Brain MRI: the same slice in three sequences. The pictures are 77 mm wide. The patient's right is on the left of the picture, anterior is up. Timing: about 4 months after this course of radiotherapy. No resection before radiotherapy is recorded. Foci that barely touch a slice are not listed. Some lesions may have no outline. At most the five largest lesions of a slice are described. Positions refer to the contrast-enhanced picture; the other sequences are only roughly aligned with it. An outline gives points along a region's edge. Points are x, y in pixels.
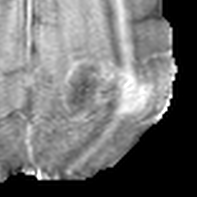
Contrast-enhanced T1-weighted image.
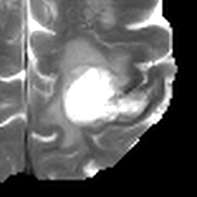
T2-weighted image.
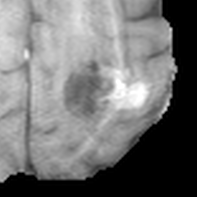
Unenhanced T1-weighted image.
There is a ring-enhancing lesion in the left frontoparietal region, measuring 37 × 25 mm. It is partly non-enhancing, probably from necrosis. Surrounding edema measures 45 × 42 mm on this slice. Position: outline 80,59 121,68 129,62 138,82 154,86 145,110 112,120 97,113 83,125 67,122 59,82.